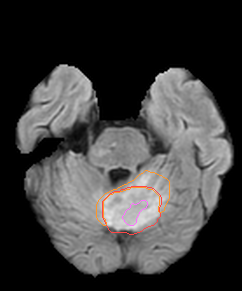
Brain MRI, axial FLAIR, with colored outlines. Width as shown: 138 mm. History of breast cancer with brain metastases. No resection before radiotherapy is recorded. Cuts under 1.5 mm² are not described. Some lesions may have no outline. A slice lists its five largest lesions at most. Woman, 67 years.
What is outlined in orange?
Edema, covering 3.0 cm² of this slice.
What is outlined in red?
There is a metastasis on both sides of the midline, measuring 35 × 29 mm.
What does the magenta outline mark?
The necrotic core, 17 × 9 mm.